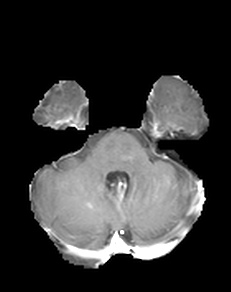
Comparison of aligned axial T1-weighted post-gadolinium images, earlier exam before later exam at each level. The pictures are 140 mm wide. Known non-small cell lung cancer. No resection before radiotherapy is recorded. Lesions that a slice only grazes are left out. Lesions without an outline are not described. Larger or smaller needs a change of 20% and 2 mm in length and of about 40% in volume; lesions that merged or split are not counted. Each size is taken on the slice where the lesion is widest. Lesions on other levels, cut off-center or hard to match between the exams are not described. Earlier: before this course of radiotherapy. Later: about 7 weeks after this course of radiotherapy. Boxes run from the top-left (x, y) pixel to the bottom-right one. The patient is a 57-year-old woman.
Level 1, earlier: lesion in the right cerebellar hemisphere, 5 mm, faint, box (87, 202) to (94, 209).
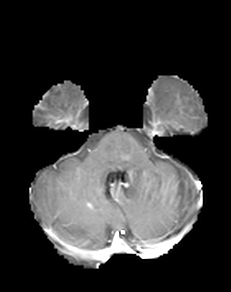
Level 1, later: the lesion in the right cerebellar hemisphere measures 6 mm, previously 5 mm (volume 0.09 to 0.12 mL), box (86, 202) to (94, 209).
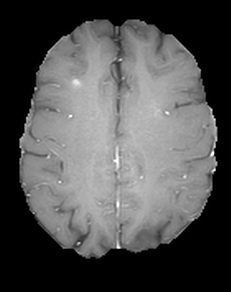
Level 2, earlier: lesion in the right frontal lobe, 9 mm.
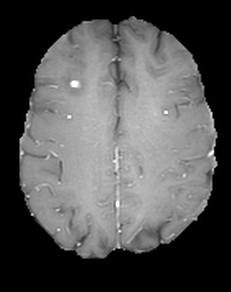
Level 2, later: the lesion in the right frontal lobe shows no clear change in size (9 mm, previously 9 mm).
Findings: Outlined metastases on the whole exam: two earlier, two now. Their total volume went from 0.46 to 0.45 mL. Among the lesions described: one stable.